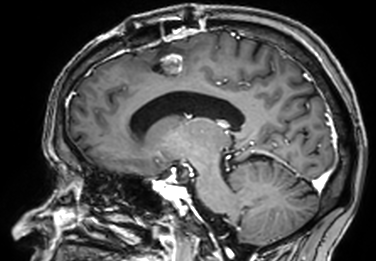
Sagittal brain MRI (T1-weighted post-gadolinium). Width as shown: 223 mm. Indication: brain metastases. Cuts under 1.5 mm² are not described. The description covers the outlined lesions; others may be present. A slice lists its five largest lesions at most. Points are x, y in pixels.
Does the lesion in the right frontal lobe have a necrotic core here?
Yes, a necrotic core is outlined in it.
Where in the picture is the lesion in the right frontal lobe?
(172, 63).